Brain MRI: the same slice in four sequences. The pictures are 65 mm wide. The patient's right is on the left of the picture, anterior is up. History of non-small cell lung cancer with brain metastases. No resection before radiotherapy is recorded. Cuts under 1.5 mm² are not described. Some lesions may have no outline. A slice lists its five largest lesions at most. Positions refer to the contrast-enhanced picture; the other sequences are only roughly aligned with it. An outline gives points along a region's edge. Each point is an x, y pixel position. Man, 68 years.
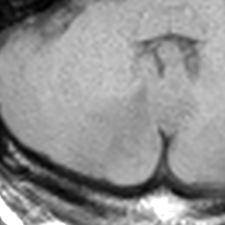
Pre-contrast T1-weighted image.
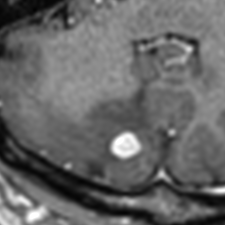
Post-contrast T1-weighted image.
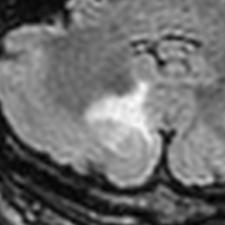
FLAIR image.
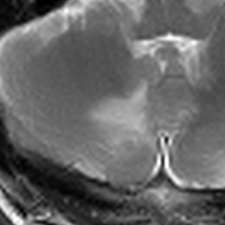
T2-weighted image.
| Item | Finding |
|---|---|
| Lesion 1 | enhancing metastasis in the right cerebellar hemisphere, 10 × 9 mm, edema 29 × 24 mm; outline 125,129 138,135 145,149 121,162 108,147 113,138 |